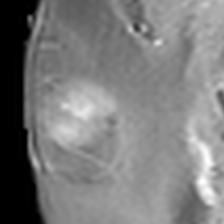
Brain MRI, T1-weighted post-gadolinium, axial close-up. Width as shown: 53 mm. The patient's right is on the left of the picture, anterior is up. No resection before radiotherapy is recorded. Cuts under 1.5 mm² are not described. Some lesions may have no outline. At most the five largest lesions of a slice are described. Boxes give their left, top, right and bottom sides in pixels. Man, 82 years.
{"lesion 1": "enhancing metastasis in the right temporoparietal region, 18 × 16 mm; box left=44, top=78, right=116, bottom=151"}